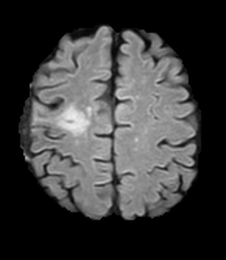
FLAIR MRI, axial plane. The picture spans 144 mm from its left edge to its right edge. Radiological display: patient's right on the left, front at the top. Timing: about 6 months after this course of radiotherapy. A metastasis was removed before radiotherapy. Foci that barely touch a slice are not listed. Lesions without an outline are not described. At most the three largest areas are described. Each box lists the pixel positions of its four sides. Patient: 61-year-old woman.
- Edema of 20 × 19 mm is seen at this level, with no outlined lesion in it. Extent of the bright signal: box left=59, top=106, right=89, bottom=137.